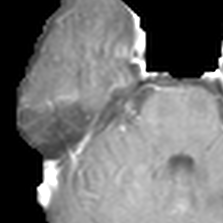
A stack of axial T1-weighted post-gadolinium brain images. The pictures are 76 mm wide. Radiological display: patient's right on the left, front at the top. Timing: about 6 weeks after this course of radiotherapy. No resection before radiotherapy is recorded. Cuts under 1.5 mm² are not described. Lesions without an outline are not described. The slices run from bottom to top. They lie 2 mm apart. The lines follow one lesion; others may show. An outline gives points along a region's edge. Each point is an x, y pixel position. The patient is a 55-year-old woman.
Slice 1: the lesion has no outline here.
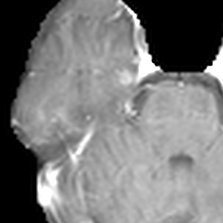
Slice 2: 6 × 4 mm, outline (126, 70) (131, 74) (131, 83) (128, 86) (119, 83) (119, 74).
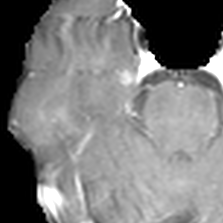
Slice 3: 6 × 4 mm, outline (126, 70) (131, 74) (131, 83) (123, 87) (119, 83) (119, 74).
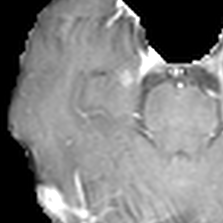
Slice 4: 6 × 5 mm, outline (127, 69) (134, 81) (123, 88) (118, 77).
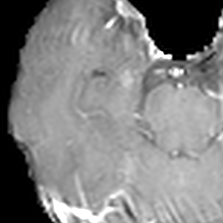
Slice 5: 6 × 5 mm, outline (128, 68) (135, 83) (130, 87) (123, 87) (118, 77).
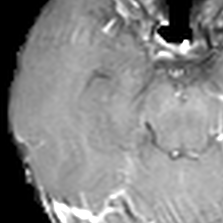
Slice 6: the lesion has no outline here.
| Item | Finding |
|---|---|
| Lesion | metastasis in the right temporal lobe |
| Size | 6 × 5 mm axial, 9 mm high, 0.16 mL |